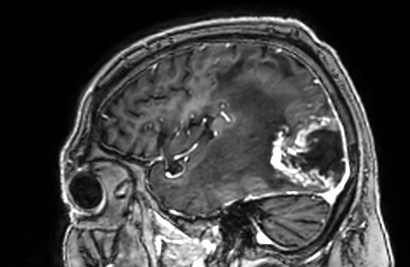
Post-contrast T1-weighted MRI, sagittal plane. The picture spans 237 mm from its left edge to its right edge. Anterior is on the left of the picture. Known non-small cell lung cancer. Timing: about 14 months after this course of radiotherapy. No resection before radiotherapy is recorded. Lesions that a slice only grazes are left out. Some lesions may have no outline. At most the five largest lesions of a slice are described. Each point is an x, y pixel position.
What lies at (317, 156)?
A ring-enhancing lesion, 48 × 47 mm in two parts, lies in the right cerebral hemisphere. A rim of enhancement surrounds a non-enhancing core.